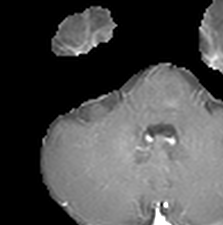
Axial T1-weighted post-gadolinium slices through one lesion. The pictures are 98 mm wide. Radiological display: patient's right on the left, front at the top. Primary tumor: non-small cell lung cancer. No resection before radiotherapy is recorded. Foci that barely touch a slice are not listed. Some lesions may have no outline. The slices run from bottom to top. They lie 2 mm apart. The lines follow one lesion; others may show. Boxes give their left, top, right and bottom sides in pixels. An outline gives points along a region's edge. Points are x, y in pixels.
Slice 1: the lesion has no outline here.
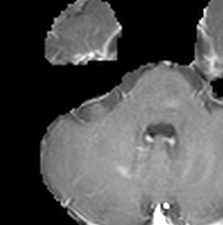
Slice 2: 8 × 5 mm, faint, outline (118, 165) (128, 167) (130, 177) (129, 179) (124, 178) (117, 171).
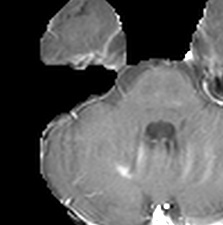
Slice 3: 10 × 5 mm, outline (116, 163) (128, 167) (129, 172) (133, 175) (133, 178) (123, 179) (115, 171).
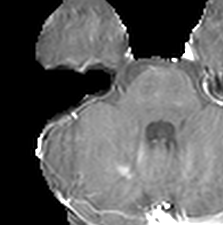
Slice 4: 9 × 6 mm, outline (118, 165) (128, 165) (134, 177) (127, 181) (120, 176) (116, 170).
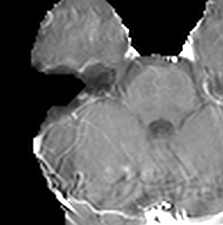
Slice 5: 6 × 4 mm, outline (120, 165) (130, 165) (131, 173) (127, 174) (123, 172).
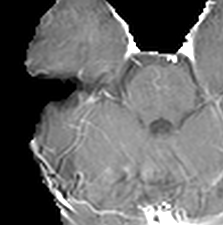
Slice 6: 3 mm, box left=123, top=165, right=130, bottom=172.
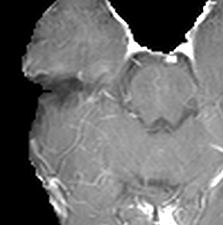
Slice 7: the lesion has no outline here.
There is a metastatic lesion in the right cerebellar hemisphere. Overall size: 10 × 5 mm axially, 10 mm craniocaudally; volume 0.23 mL.